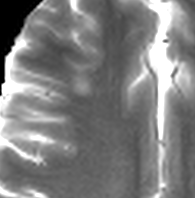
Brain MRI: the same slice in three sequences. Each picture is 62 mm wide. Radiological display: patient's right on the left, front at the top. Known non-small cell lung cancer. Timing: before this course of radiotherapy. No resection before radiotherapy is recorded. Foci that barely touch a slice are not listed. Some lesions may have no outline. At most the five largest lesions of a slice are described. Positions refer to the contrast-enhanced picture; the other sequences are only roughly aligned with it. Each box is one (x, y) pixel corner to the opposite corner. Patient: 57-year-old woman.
T2-weighted image.
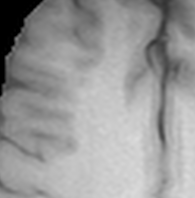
Pre-contrast T1-weighted image.
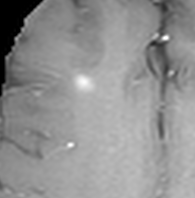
Post-contrast T1-weighted image.
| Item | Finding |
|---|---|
| Lesion 1 | metastasis in the right frontal lobe, 8 × 7 mm; box (71, 74) to (96, 96) |